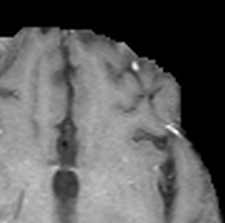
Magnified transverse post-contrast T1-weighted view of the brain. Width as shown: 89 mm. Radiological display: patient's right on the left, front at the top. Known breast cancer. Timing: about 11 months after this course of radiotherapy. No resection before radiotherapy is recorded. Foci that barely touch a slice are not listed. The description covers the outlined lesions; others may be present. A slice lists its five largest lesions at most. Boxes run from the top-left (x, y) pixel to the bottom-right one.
Findings: At the surface of the left frontal lobe there is an enhancing nodule, 5 mm. Location in the picture: box (130, 61) to (141, 72).
Impression: Enhancing metastasis at the surface of the left frontal lobe.